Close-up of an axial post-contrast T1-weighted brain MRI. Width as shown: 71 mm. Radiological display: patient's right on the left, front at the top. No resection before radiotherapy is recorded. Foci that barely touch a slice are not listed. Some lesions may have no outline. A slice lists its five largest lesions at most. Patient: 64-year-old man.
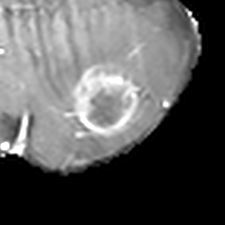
In the left cerebellar hemisphere there is a ring-enhancing lesion, 24 × 23 mm. It has a non-enhancing center.